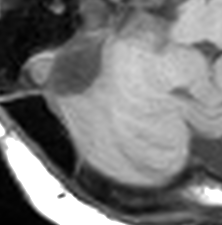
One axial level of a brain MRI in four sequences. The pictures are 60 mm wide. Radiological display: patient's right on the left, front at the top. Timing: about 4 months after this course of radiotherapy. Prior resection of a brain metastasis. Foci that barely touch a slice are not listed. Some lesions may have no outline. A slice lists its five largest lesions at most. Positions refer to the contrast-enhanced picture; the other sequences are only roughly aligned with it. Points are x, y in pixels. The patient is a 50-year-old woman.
Pre-contrast T1-weighted image.
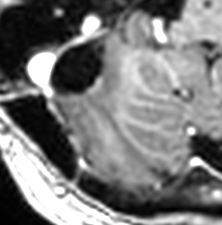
Post-contrast T1-weighted image.
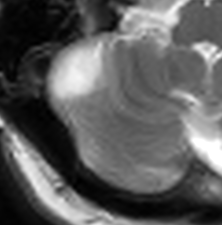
T2-weighted image.
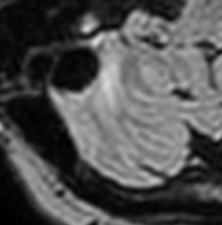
FLAIR image.
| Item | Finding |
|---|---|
| Lesion 1 | outlined tissue at the operated site at the surface of the right cerebellar hemisphere, 6 × 3 mm, faint, edema 14 × 10 mm; (97, 86) |